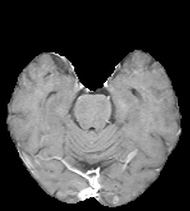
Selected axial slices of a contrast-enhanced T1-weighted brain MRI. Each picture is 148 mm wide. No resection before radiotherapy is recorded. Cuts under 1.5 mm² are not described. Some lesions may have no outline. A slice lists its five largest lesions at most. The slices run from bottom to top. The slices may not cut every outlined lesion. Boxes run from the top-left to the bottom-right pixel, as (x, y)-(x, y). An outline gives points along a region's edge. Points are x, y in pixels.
Slice 1: Faint lesion in the left occipital lobe, 7 × 5 mm, outline (115, 196) (118, 196) (119, 197) (119, 202) (117, 204) (114, 204) (113, 202) (114, 201) (114, 197).
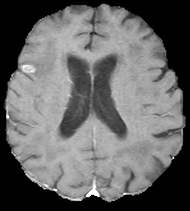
Slice 2: Enhancing metastasis in the right frontal lobe, 11 × 8 mm, outline (23, 65) (33, 65) (35, 68) (35, 72) (34, 73) (24, 73) (21, 70) (21, 67).
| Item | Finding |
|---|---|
| Metastases | 2, total 0.88 mL |
| Largest by volume | 11 × 8 mm in the right frontal lobe |